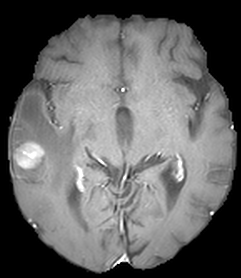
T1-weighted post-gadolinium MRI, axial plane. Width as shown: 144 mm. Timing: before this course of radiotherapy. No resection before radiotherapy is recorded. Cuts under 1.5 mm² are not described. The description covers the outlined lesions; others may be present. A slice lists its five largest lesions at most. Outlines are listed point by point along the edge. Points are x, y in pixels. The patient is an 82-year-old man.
- A metastasis in the right temporoparietal region measures 20 × 18 mm. Location in the picture: outline 27,140 38,142 45,149 42,164 35,170 23,170 13,160 15,148.